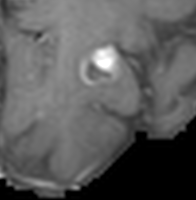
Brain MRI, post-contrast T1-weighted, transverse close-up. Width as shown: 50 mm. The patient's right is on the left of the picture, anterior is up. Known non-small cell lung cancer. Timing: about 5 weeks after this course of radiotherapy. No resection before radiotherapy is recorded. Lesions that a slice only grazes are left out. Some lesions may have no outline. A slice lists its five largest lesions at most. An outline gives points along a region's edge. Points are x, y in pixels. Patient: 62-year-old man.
{"lesion 1": "enhancing metastasis in the left parietal lobe, 13 × 10 mm, necrotic center; outline (99, 45) (113, 45) (119, 50) (123, 76) (101, 85) (84, 85) (80, 81) (81, 62)"}